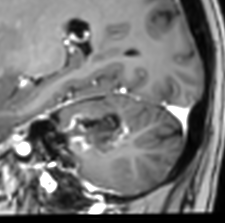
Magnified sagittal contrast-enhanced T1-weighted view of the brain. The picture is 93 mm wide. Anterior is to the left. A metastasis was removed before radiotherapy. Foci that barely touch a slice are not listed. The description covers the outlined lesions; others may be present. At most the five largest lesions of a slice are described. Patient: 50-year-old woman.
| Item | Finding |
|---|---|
| Lesion 1 | enhancing tissue at the site of surgery over the right cerebellar hemisphere, 26 mm from end to end in two parts |